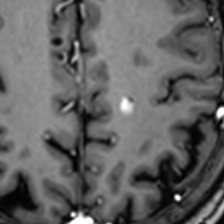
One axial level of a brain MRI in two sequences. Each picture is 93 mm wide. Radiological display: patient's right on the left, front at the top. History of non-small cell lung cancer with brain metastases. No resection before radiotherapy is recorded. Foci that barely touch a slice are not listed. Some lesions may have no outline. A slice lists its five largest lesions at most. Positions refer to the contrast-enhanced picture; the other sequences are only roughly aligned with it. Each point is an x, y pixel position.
Contrast-enhanced T1-weighted image.
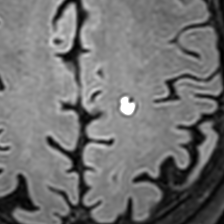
T2 FLAIR image.
There is an enhancing lesion in the left frontoparietal region, measuring 10 × 7 mm. In the picture: (126, 107).